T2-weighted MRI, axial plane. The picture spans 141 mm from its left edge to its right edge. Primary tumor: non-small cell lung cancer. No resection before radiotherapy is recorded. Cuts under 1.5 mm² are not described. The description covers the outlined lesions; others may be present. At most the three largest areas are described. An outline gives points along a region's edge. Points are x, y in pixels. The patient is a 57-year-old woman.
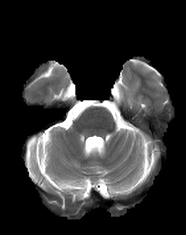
{"edema 1": "15 × 8 mm in the right cerebellar hemisphere; outline 65,160 68,162 70,160 77,160 80,163 82,170 79,169 68,169 63,162"}